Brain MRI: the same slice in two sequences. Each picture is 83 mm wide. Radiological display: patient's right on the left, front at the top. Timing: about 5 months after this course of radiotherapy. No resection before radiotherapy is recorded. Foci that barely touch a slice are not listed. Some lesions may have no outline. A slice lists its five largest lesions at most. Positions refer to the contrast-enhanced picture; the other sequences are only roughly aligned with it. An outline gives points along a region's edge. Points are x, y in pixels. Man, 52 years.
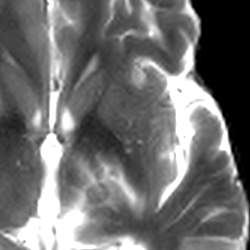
T2-weighted image.
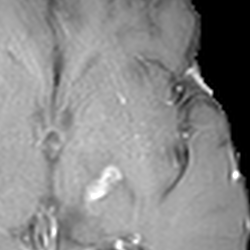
Contrast-enhanced T1-weighted image.
A metastatic lesion, 13 × 9 mm, lies in the left deep gray matter. T2/FLAIR-bright signal around it, in keeping with edema, spans 32 × 28 mm. Location in the picture: outline (108, 165) (119, 168) (124, 173) (122, 182) (110, 193) (102, 189) (88, 189).